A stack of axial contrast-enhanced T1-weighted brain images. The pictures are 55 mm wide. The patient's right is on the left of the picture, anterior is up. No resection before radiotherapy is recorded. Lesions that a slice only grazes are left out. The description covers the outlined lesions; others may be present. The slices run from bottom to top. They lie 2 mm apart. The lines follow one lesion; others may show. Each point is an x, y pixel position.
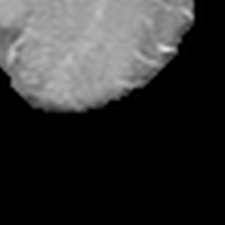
Slice 1: the lesion has no outline here.
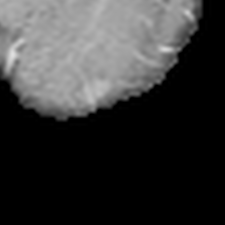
Slice 2: 6 × 3 mm, faint, (92, 90).
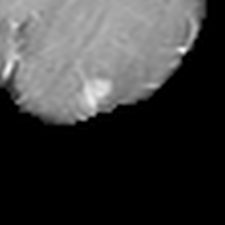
Slice 3: 10 × 7 mm, (93, 92).
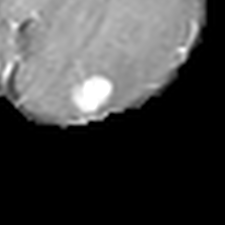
Slice 4: 12 × 9 mm, (91, 95).
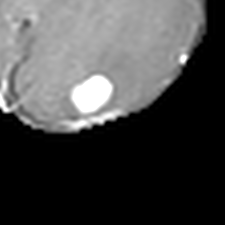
Slice 5: 12 × 9 mm, (91, 95).
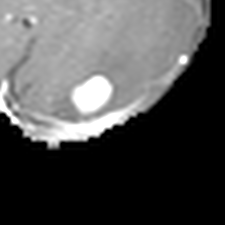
Slice 6: 13 × 9 mm, (85, 96).
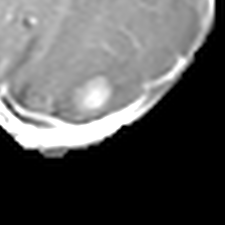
Slice 7: 12 × 8 mm, (87, 97).
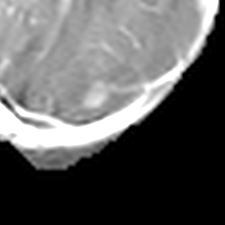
Slice 8: 9 × 6 mm, (96, 93).
Findings: There is an enhancing lesion in the left cerebellar hemisphere. Overall size: 13 × 9 mm axially, 13 mm craniocaudally; volume 0.77 mL.